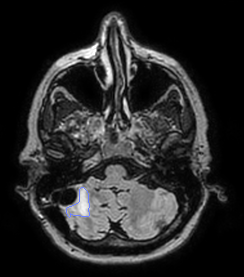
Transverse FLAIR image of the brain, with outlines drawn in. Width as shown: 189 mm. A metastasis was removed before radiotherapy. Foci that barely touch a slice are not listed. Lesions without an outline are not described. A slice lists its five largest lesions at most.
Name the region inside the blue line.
Edema, covering 2.1 cm² of this slice.